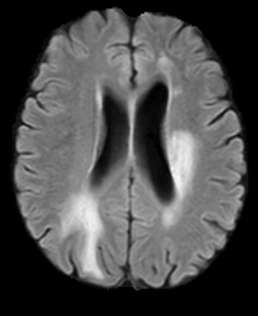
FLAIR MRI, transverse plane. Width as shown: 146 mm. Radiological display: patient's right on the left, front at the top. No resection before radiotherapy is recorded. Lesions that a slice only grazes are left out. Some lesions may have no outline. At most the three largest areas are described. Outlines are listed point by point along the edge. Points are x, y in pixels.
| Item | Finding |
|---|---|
| Edema 1 | 48 × 26 mm; outline 76,197 87,197 95,203 104,225 99,239 95,241 95,259 104,267 102,278 82,270 79,230 67,241 59,238 61,216 |
| Edema 2 | 34 × 18 mm; outline 176,132 190,132 201,144 197,157 197,178 183,192 174,181 169,153 170,137 |